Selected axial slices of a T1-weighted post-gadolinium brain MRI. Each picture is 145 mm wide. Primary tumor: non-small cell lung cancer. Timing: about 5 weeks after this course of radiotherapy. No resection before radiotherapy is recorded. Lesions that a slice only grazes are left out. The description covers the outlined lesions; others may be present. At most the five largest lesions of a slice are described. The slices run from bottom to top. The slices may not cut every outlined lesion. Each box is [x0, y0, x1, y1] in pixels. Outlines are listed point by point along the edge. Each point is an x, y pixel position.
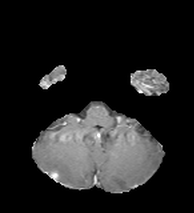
Slice 1: Metastasis in the right cerebellar hemisphere, 6 × 5 mm, outline 52,173 58,173 59,174 58,178 57,179 53,178 51,176.
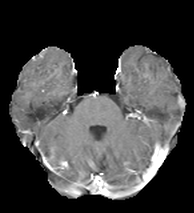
Slice 2: Metastasis near the tentorium on the right, 10 × 7 mm, outline 60,160 67,160 70,163 71,168 69,171 59,166 58,163.
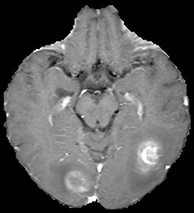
Slice 3: Enhancing mass near the tentorium on the right, 21 × 16 mm, outline 75,170 86,175 91,183 89,190 77,193 70,191 65,186 65,176; enhancing lesion in the left cerebral hemisphere, 28 × 21 mm, outline 147,138 156,140 161,145 159,151 161,154 161,168 154,173 143,175 136,169 136,156 137,148.
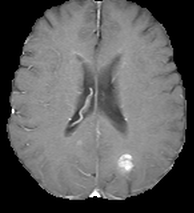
Slice 4: Poorly enhancing lesion in the right parietal lobe, 6 × 5 mm, outline 77,140 81,140 83,144 82,145 76,145; enhancing lesion in the left parietal lobe, 18 × 14 mm, outline 123,153 133,154 133,162 135,165 134,169 126,175 122,175 117,169 117,159.
Six metastases are outlined on this exam, with a total volume of 14 mL. The largest by volume lies in the left cerebral hemisphere and measures 28 × 21 mm.